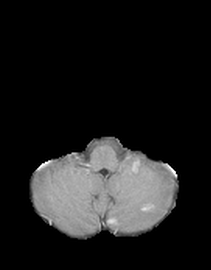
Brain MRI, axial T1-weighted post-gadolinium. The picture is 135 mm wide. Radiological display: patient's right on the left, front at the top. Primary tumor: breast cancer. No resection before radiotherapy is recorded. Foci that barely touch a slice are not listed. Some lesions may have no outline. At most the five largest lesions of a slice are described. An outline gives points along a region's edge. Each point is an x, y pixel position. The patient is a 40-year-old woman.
Findings: In the cerebellum near the midline there is an enhancing nodule, 8 × 6 mm. Position: outline 109,218 117,218 118,223 113,226 106,224 106,221. In the left cerebellar hemisphere there is a lesion, 10 × 5 mm. It is faint on this slice. Position: outline 138,159 140,161 140,166 139,171 136,174 132,171 132,164. There is a faint lesion in the left cerebellar hemisphere, measuring 9 × 7 mm. Position: outline 147,202 155,205 155,209 151,213 144,213 141,210 142,205.
Impression: Multiple brain metastases.